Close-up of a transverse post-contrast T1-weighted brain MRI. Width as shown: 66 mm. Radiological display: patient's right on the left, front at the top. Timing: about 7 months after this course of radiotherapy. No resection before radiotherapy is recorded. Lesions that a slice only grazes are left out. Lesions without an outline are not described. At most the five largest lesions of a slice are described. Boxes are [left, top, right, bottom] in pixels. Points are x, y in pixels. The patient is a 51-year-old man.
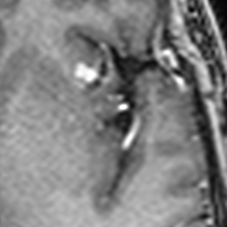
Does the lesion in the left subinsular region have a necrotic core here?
Yes, a necrotic core is outlined in it.
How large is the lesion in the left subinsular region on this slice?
About 10 × 8 mm.